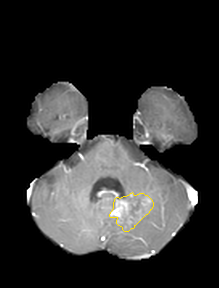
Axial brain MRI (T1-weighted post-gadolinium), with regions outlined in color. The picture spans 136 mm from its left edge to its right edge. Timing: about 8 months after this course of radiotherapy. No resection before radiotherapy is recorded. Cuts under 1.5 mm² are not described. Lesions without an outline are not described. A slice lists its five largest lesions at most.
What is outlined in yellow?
A lesion in the left cerebellar hemisphere measures 28 × 22 mm. Its enhancement is faint at this level.